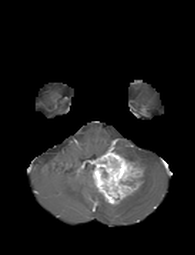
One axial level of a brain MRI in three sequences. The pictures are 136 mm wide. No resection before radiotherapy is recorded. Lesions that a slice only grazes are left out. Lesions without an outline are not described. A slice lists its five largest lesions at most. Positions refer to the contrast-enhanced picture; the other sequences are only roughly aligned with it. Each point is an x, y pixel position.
Post-contrast T1-weighted image.
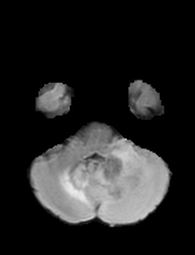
T2 FLAIR image.
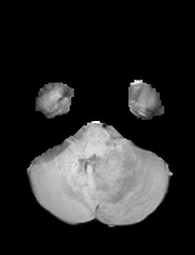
Unenhanced T1-weighted image.
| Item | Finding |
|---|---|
| Lesion 1 | enhancing mass in the left cerebellar hemisphere, 45 × 39 mm, edema 75 × 58 mm; (116, 177) |